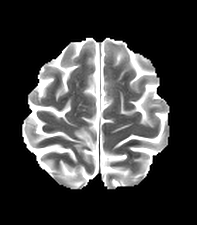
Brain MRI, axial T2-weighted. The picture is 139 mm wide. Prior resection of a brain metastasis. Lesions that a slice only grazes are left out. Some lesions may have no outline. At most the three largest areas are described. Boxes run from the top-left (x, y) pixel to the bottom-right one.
Edema of 21 × 17 mm is seen at this level, with no outlined lesion in it. Extent of the bright signal: box (73, 125) to (96, 154).